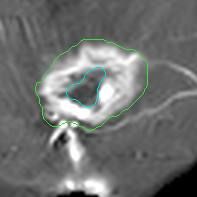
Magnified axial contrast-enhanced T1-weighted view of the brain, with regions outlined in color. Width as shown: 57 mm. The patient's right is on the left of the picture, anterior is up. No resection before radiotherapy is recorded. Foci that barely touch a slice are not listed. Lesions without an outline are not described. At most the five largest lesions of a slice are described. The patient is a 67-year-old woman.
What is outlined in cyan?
The necrotic core, 13 × 9 mm.
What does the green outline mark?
A metastasis on both sides of the midline measures 34 × 24 mm. Its center does not enhance, in keeping with necrosis.